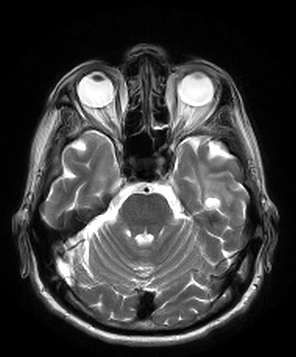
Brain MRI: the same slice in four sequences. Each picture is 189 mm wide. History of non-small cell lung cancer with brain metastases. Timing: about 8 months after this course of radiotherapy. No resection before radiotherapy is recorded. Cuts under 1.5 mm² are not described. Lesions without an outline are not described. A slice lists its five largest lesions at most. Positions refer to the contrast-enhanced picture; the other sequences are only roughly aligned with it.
T2-weighted image.
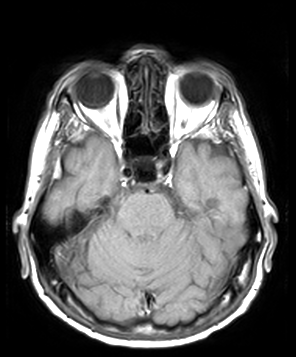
Unenhanced T1-weighted image.
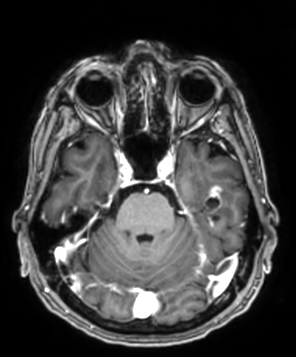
T1-weighted post-gadolinium image.
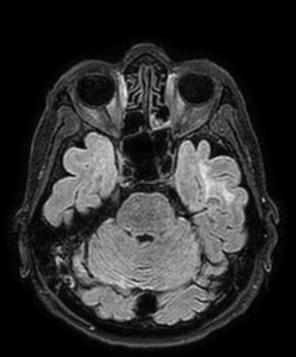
FLAIR image.
{"lesion 1": "enhancing lesion in the left temporal lobe, 20 × 14 mm, necrotic center, edema 32 × 17 mm"}